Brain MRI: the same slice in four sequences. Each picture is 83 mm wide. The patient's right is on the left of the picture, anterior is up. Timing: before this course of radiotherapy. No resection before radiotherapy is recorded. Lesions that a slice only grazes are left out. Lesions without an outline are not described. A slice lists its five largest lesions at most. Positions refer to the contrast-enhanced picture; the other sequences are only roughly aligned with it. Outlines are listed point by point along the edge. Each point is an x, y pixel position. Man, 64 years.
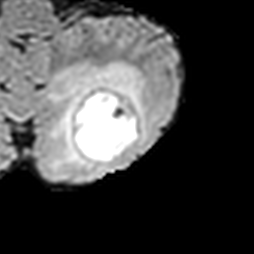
FLAIR image.
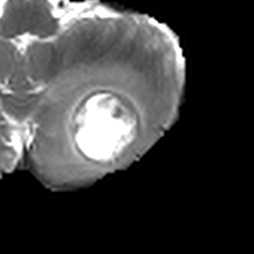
T2-weighted image.
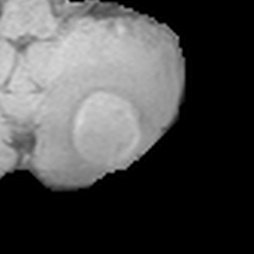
Pre-contrast T1-weighted image.
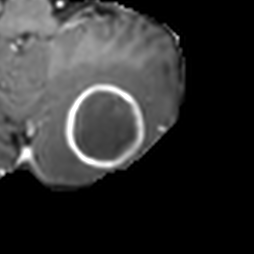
T1-weighted post-gadolinium image.
In the left cerebellar hemisphere there is a centrally necrotic metastasis, 29 × 27 mm. A rim of enhancement surrounds a non-enhancing core. Surrounding edema measures 45 × 38 mm on this slice. Position: outline 93,82 132,92 147,123 137,155 111,171 80,164 62,135 65,110.